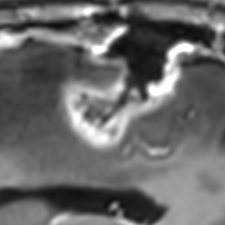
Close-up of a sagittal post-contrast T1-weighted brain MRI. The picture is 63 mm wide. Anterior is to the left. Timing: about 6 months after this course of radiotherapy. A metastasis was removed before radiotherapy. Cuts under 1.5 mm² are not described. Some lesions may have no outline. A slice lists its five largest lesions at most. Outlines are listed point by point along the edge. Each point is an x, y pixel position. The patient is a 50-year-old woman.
There is enhancing tissue at the site of surgery in the right frontoparietal region, measuring 42 × 31 mm. Its center does not enhance. In the picture: outline (123, 27) (127, 31) (113, 48) (181, 43) (194, 50) (181, 61) (183, 77) (165, 105) (139, 117) (115, 148) (92, 148) (66, 125) (59, 93) (71, 77) (98, 84) (119, 71) (117, 67) (92, 66) (82, 41) (95, 41).